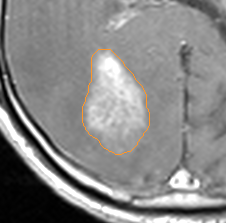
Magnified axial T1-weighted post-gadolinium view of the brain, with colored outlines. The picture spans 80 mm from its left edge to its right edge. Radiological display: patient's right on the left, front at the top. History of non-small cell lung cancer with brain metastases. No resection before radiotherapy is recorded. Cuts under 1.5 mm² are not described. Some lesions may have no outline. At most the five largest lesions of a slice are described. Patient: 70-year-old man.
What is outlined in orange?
In the right cerebral hemisphere there is an enhancing lesion, 38 × 24 mm.